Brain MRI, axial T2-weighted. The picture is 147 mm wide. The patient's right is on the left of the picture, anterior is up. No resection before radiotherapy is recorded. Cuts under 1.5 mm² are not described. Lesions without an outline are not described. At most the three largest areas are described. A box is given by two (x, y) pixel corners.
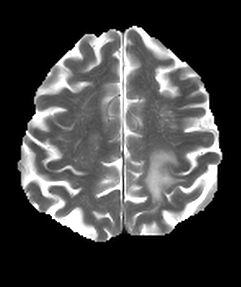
{"edema 1": "34 × 25 mm in the left frontoparietal region; box (142, 148)-(183, 202)"}